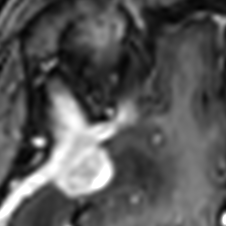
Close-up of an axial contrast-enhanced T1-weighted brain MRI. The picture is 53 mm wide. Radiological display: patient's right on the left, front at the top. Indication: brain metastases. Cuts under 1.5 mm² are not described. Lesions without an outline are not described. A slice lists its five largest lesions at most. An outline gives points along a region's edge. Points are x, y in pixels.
- An enhancing metastasis in the right frontotemporal region measures 28 × 25 mm. In the picture: outline 60,89 91,125 112,120 126,102 135,108 134,121 107,145 114,162 113,180 99,194 83,199 68,198 41,183 41,170 58,140 49,99.